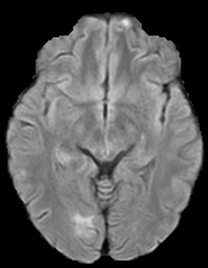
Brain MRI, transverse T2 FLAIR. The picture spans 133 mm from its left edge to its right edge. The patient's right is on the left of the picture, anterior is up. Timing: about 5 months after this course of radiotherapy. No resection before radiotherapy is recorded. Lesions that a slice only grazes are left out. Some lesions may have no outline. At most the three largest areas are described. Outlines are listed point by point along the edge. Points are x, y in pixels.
Findings: Edema of 15 × 14 mm is seen at this level, with no outlined lesion in it. Extent of the bright signal: outline 76,210 80,211 85,217 95,214 94,225 90,228 87,227 84,229 77,228 73,223 73,213.